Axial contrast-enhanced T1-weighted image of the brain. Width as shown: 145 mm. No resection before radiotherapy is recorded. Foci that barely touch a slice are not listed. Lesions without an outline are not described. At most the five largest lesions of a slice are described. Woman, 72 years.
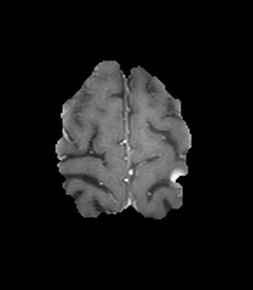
- A metastasis in the left frontoparietal region measures 12 × 10 mm.